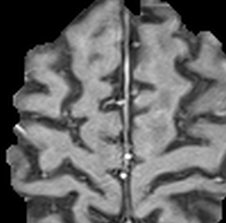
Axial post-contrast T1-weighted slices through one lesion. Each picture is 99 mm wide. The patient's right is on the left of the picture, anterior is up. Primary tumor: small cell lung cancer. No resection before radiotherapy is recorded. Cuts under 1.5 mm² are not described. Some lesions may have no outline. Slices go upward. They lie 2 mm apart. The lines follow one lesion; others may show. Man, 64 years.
Slice 1: the lesion has no outline here.
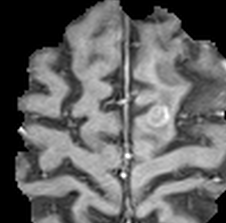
Slice 2: 10 × 9 mm, with a necrotic core.
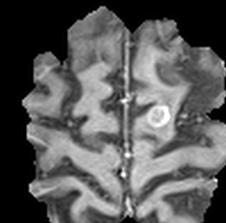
Slice 3: 12 × 10 mm, with a necrotic core.
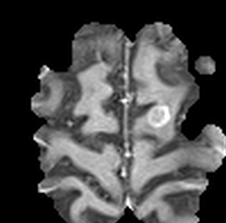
Slice 4: 12 × 11 mm, with a necrotic core.
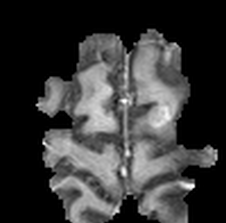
Slice 5: 12 × 9 mm.
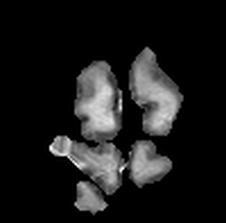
Slice 6: the lesion has no outline here.
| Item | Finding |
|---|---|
| Lesion | metastatic lesion in the left frontal lobe |
| Size | 12 × 11 mm axial, 9 mm high, 0.66 mL |
| Necrotic core | 15% |